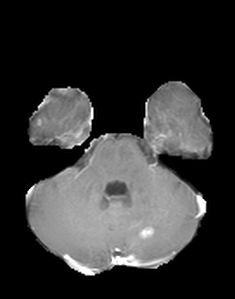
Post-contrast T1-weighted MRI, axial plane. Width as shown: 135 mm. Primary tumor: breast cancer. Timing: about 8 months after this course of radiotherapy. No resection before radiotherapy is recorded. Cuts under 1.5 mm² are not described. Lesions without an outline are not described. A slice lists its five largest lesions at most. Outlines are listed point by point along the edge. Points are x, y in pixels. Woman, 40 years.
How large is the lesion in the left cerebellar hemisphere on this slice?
About 10 × 7 mm.
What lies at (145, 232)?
There is an enhancing lesion in the left cerebellar hemisphere, measuring 10 × 7 mm.